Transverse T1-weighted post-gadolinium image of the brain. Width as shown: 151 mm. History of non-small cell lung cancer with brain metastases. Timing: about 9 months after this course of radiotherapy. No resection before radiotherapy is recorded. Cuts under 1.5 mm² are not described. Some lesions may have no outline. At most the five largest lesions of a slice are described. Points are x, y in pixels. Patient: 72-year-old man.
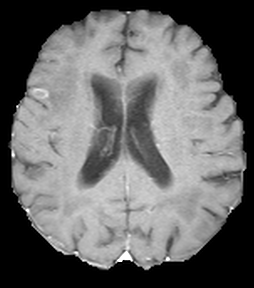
There is an enhancing nodule in the right frontal lobe, measuring 10 × 7 mm. Position: (40, 93).